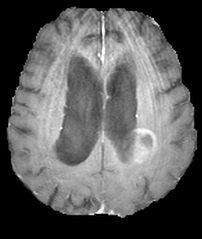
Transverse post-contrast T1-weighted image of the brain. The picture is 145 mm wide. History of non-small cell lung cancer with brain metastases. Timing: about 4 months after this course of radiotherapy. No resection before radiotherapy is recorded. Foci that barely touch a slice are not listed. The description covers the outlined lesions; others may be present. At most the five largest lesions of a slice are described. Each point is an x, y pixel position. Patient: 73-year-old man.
In the left frontoparietal region there is a ring-enhancing lesion, 27 × 18 mm. It has a non-enhancing center. In the picture: (146, 144).